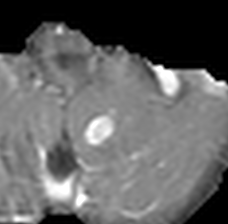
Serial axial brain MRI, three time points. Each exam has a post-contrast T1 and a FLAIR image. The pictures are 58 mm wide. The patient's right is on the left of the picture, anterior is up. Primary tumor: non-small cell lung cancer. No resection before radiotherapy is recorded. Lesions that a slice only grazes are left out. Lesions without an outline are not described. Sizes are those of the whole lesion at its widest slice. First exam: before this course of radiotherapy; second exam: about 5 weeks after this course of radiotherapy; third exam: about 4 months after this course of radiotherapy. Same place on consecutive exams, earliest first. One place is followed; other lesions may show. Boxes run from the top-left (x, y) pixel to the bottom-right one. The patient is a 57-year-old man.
First exam: 10 × 8 mm, 0.53 mL, box (85, 116) to (116, 144).
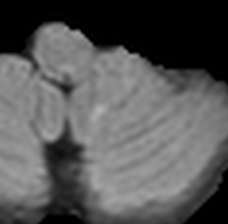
First exam, FLAIR: edema 6 × 3 mm at this level, 0.55 mL in all.
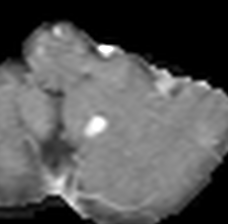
Second exam: 8 × 6 mm, 0.24 mL, box (81, 112) to (109, 140).
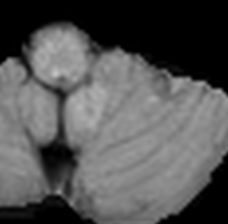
Second exam, FLAIR: no edema outlined at this level.
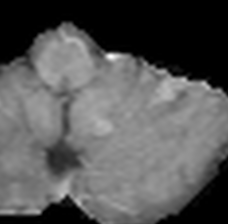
Third exam: 6 × 5 mm, 0.09 mL, faint, box (96, 120) to (112, 136).
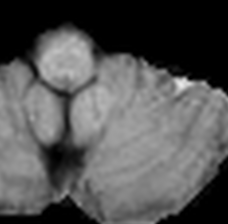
Third exam, FLAIR: no edema outlined at this level.
The images follow a lesion in the left medial cerebellum. On the second exam, it measures 8 mm against 10 mm before (volume 0.53 to 0.24 mL). On the third exam, it decreased from 8 to 6 mm (volume 0.24 to 0.09 mL). Over the same time the edema decreased from 0.55 to 0 mL.